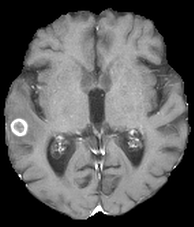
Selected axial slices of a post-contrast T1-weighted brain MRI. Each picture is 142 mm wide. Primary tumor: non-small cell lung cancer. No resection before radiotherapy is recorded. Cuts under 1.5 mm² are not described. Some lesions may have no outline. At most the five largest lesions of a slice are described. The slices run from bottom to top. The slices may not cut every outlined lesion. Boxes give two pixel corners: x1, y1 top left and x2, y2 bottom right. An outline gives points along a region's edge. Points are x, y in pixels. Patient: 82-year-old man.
Slice 1: Metastasis in the right temporal lobe, 15 × 13 mm, outline 16,118 23,118 26,120 29,127 26,136 16,136 11,131 9,126 12,120.
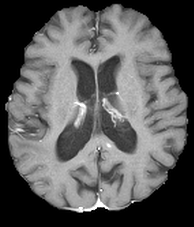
Slice 2: Metastasis in the right temporal lobe, 7 × 4 mm, outline 17,127 23,127 24,131 23,132 16,132 15,131; enhancing lesion in the left cerebral hemisphere, 6 × 4 mm, outline 105,142 109,142 112,147 111,148 105,147 104,146.
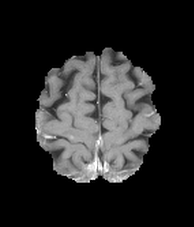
Slice 3: Faint lesion in the right frontoparietal region, 4 mm, box x1=69 y1=135 x2=74 y2=140.
- The exam shows three outlined metastases, 2.1 mL in all.
- The largest by volume lies in the right temporal lobe and measures 15 × 13 mm.